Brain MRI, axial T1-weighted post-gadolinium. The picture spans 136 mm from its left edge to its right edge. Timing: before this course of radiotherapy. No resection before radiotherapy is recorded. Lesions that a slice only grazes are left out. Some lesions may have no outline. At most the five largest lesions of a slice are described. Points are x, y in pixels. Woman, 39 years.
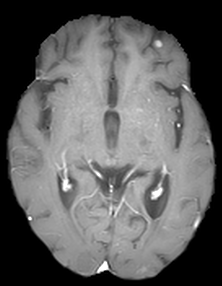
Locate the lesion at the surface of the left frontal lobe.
(157, 43).
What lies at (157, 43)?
There is a metastasis at the surface of the left frontal lobe, measuring 6 × 6 mm.
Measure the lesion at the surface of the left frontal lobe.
About 6 × 6 mm.